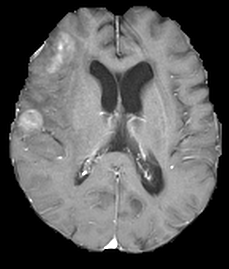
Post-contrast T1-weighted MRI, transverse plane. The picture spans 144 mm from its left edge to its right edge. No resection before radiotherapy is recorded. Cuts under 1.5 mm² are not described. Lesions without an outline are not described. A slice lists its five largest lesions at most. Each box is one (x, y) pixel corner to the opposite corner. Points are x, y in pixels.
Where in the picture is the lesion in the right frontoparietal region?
Box (19, 108) to (44, 132).
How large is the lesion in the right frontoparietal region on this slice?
About 17 × 15 mm.
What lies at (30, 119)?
An enhancing metastasis in the right frontoparietal region measures 17 × 15 mm.